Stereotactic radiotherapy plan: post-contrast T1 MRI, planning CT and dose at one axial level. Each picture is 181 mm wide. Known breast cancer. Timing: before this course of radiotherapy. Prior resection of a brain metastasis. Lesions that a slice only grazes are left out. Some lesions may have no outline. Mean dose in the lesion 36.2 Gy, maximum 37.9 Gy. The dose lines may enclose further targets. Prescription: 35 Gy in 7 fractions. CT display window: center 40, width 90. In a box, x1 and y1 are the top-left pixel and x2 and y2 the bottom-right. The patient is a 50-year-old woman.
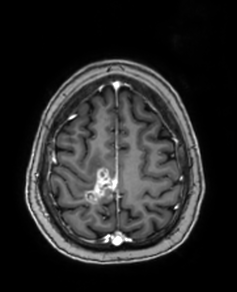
Enhancing tissue at the site of surgery over the right frontoparietal region measures 30 mm long and up to 12 mm thick. Its center does not enhance. Location in the picture: box x1=84 y1=168 x2=115 y2=205.
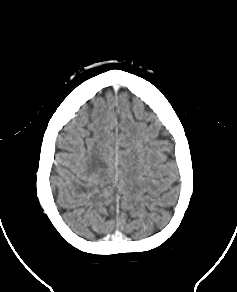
Planning CT at the same level.
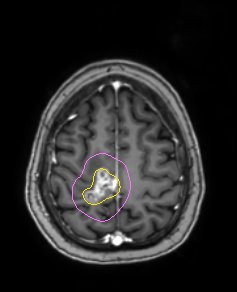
MRI with isodose lines: the yellow line is the prescription dose and the magenta line half of it.
Findings: On this slice all or nearly all of the lesion lies inside the prescription line. The prescription dose covers 89% of the lesion's volume. The half-dose line encloses 51 × 44 mm on this slice.